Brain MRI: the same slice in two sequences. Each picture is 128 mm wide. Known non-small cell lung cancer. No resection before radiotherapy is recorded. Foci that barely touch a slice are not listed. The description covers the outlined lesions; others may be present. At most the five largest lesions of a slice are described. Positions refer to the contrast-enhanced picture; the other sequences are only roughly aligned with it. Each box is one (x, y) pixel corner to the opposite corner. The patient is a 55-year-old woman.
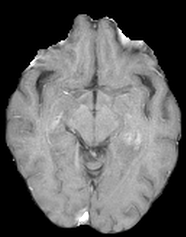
Contrast-enhanced T1-weighted image.
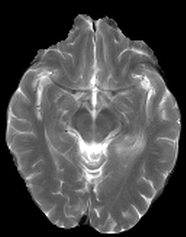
T2-weighted image.
A faint lesion, 14 × 12 mm, lies in the left cerebral hemisphere. Bright T2/FLAIR signal (edema or treatment change) of 29 × 21 mm surrounds it. In the picture: box (122, 130) to (141, 146).